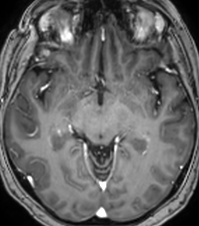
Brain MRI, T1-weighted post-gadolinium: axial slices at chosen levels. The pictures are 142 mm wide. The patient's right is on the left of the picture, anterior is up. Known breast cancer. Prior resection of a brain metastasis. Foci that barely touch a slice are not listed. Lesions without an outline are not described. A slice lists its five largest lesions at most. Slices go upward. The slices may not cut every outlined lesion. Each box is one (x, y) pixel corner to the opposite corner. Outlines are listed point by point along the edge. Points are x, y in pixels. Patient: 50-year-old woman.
Slice 1: Enhancing lesion at the surface of the right frontal region, 9 × 8 mm, box (39, 49) to (50, 57).
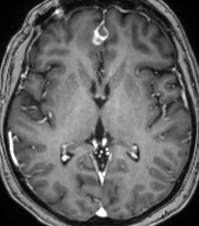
Slice 2: Enhancing lesion in the paramedian frontal region, 20 × 13 mm, box (91, 21) to (109, 46).
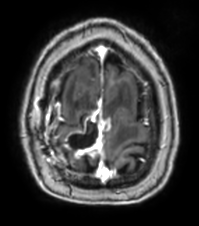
Slice 3: Enhancing tissue at the operated site in the right frontoparietal region, 44 × 30 mm, box (64, 102) to (112, 159).
Findings: The exam shows two outlined metastases, 2.2 mL in all. The largest by volume, 20 × 13 mm, is in the paramedian frontal region. Outlined tissue at the operated site in the right frontoparietal region measures 44 × 30 mm.
Impression: Multiple brain metastases.